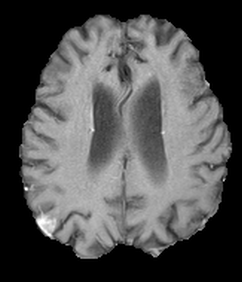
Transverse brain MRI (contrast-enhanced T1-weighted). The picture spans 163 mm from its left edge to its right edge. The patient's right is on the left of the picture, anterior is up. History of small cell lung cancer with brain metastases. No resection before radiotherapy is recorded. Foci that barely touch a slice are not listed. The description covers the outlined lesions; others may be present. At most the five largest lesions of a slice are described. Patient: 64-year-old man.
Findings: There is a metastasis in the right parieto-occipital region, measuring 17 × 14 mm.
Impression: Metastatic lesion in the right parieto-occipital region.